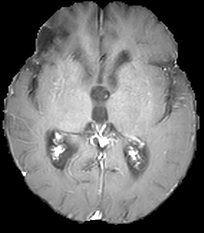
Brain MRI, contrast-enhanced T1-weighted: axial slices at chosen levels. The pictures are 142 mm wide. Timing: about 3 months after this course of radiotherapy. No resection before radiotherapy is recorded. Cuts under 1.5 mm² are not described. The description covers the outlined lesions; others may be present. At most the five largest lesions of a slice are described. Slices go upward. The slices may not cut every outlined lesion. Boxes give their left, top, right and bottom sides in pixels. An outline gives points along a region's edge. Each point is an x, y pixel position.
Slice 1: Plaque-like enhancing deposit over the right frontal region, 23 × 15 mm, outline (44, 23) (57, 31) (57, 42) (50, 53) (42, 56) (36, 50) (36, 38).
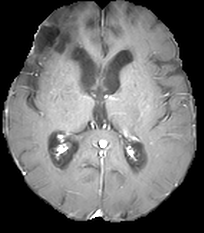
Slice 2: Plaque-like enhancing deposit over the right frontal region, 6 × 5 mm; lesion in the left parieto-occipital region, 11 × 8 mm, outline (118, 171) (123, 172) (126, 176) (126, 183) (121, 187) (116, 185) (115, 181) (115, 176).
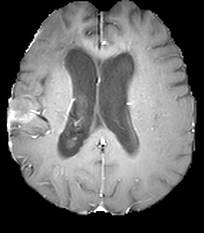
Slice 3: Enhancing mass in the right frontoparietal region, 23 × 20 mm.
- Number of metastases: three; total tumor volume 7.3 mL.
- The largest by volume lies in the right frontoparietal region and measures 23 × 20 mm.